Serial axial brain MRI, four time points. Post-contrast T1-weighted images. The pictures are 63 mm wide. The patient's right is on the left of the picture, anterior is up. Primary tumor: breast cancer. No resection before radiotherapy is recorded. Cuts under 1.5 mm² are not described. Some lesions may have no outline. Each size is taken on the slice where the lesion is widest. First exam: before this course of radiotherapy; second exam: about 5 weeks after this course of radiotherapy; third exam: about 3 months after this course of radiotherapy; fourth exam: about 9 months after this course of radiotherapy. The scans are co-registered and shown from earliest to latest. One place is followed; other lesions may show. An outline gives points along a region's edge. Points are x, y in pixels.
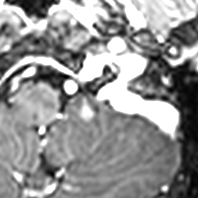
First exam: 10 × 8 mm, 0.43 mL, outline 82,98 95,108 94,121 82,121 78,118 77,107.
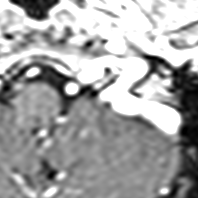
Second exam: 10 × 6 mm, 0.11 mL, faint, outline 94,125 102,128 100,137 83,137 80,135 82,127.
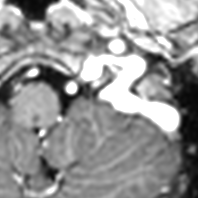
Third exam: no lesion outlined at this place.
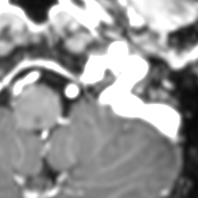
Fourth exam: no lesion outlined at this place.
Target: a metastasis at the surface of the left cerebellar hemisphere. On the second exam, it measures 10 mm against 10 mm before (volume 0.43 to 0.11 mL). On the third exam, it is not outlined any more (10 mm before). On the fourth exam, it still has no outline.